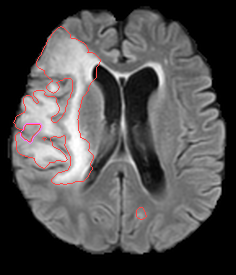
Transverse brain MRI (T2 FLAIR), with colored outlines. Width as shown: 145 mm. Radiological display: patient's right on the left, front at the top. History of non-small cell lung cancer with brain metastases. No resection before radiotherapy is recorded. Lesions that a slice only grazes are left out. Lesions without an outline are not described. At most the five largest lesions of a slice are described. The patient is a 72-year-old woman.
Magenta: tumor; red: edema.
Findings: A metastasis, 14 × 11 mm, lies in the right frontoparietal region. Bright T2/FLAIR signal (edema or treatment change) of 96 × 53 mm surrounds it.